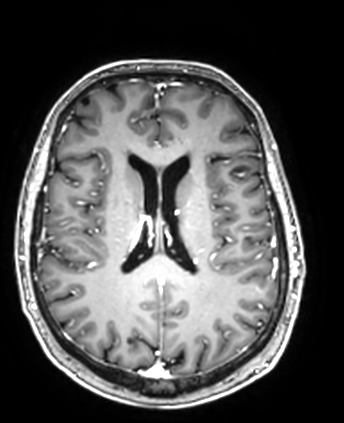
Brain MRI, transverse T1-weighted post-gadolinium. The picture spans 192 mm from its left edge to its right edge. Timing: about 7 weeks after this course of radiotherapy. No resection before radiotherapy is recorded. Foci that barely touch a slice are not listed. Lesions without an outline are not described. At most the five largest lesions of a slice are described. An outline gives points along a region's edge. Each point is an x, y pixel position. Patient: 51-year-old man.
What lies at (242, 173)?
There is a metastasis in the left frontal lobe, measuring 6 × 4 mm.
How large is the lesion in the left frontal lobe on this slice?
About 6 × 4 mm.